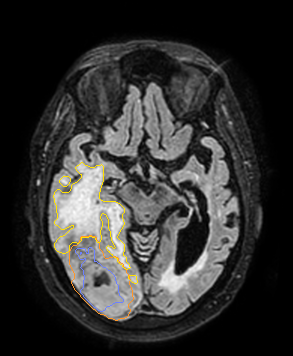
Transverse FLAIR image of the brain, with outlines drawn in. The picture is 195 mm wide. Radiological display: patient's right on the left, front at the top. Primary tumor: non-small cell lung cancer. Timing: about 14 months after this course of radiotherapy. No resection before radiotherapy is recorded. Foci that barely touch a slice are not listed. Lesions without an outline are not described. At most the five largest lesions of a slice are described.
Orange: tumor; blue: necrotic core; yellow: FLAIR-bright signal (edema or treatment change).
Findings: There is a metastasis in the right cerebral hemisphere, measuring 61 × 36 mm. T2/FLAIR-bright signal around it, in keeping with edema, spans 77 × 53 mm.